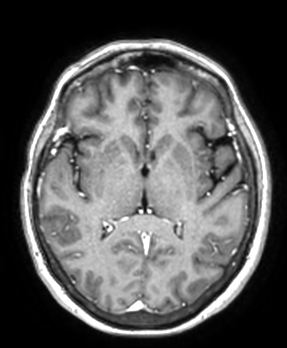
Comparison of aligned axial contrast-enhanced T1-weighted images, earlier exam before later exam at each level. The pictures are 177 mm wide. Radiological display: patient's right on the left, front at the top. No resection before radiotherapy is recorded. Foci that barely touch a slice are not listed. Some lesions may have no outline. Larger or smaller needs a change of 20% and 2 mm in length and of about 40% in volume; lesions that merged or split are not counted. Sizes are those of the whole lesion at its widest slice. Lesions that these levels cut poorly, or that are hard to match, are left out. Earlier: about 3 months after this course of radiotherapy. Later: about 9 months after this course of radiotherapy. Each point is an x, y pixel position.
Level 1, earlier: lesion in the right insular region, 6 mm, (91, 147).
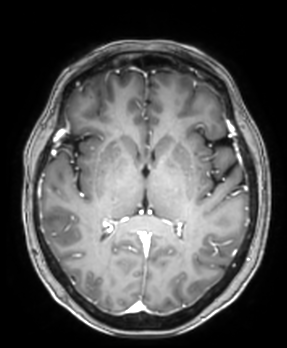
Level 1, later: the lesion in the right insular region measures 4 mm against 6 mm before (volume 0.05 to 0.02 mL), (92, 147).
Outlined metastases on the whole exam: one earlier, one now. Their volume is 0.02 mL, previously 0.05 mL.